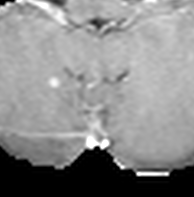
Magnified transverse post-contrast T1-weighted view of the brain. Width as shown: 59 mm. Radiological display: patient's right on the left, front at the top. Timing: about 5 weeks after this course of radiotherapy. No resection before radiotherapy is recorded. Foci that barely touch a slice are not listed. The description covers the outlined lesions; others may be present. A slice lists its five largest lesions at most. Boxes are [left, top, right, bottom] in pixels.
Findings: In the right cerebellar hemisphere there is an enhancing metastasis, 4 mm. In the picture: box [48, 77, 61, 88].
Impression: Enhancing metastasis in the right cerebellar hemisphere.